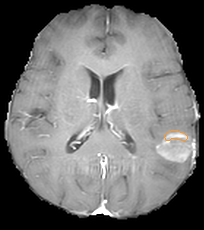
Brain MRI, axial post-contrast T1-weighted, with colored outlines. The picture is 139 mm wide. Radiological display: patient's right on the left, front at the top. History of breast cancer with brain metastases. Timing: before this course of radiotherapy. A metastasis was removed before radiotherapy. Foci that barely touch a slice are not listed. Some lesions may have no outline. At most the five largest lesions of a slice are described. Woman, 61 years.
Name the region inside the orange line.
Enhancing tissue at the site of surgery, 15 × 7 mm, lies in the left parietal lobe.